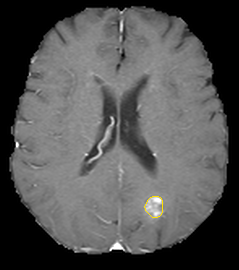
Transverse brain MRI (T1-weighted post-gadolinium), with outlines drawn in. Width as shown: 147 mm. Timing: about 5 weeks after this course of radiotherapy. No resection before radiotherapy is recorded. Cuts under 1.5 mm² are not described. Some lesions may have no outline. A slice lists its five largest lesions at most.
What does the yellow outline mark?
In the left parietal lobe there is an enhancing metastasis, 13 × 11 mm.